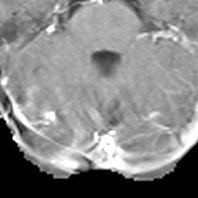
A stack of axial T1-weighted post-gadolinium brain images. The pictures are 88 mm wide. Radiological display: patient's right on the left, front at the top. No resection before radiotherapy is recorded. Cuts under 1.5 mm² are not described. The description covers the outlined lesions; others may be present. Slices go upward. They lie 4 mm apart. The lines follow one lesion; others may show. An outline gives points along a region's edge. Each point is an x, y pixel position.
Slice 1: the lesion has no outline here.
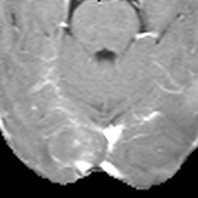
Slice 2: 20 × 17 mm, with a necrotic core, outline (63, 127) (81, 129) (90, 137) (93, 149) (88, 163) (60, 165) (51, 158) (49, 143).
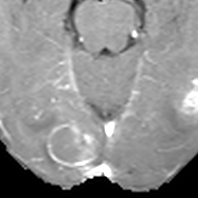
Slice 3: 25 × 20 mm, with a necrotic core, outline (72, 120) (99, 141) (99, 158) (78, 168) (52, 161) (45, 150) (45, 137).
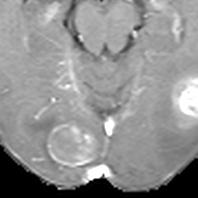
Slice 4: 25 × 21 mm, with a necrotic core, outline (66, 121) (78, 122) (96, 137) (101, 154) (93, 163) (69, 168) (48, 158) (48, 132).
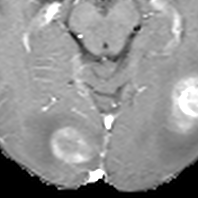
Slice 5: 21 × 16 mm, outline (65, 127) (77, 129) (91, 143) (94, 154) (88, 161) (71, 165) (52, 155) (51, 136).
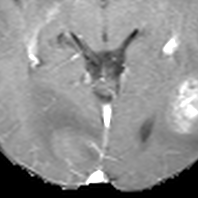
Slice 6: 20 × 15 mm, faint, outline (60, 127) (73, 129) (76, 141) (87, 157) (84, 163) (67, 163) (54, 157) (51, 151) (51, 132).
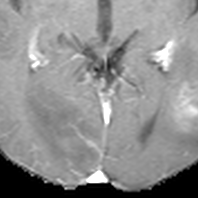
Slice 7: the lesion has no outline here.
The images show an enhancing lesion near the tentorium on the right. It measures 25 × 21 mm in the axial plane and 22 mm in total height, with a volume of 5.3 mL. About 19% of the lesion is necrotic.